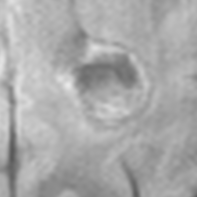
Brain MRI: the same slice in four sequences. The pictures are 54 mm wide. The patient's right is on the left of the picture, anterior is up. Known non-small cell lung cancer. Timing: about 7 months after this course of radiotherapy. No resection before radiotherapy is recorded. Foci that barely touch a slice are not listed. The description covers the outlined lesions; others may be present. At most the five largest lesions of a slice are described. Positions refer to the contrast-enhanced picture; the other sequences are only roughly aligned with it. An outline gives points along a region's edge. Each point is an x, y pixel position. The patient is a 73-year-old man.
Unenhanced T1-weighted image.
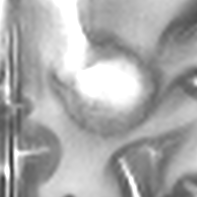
T2-weighted image.
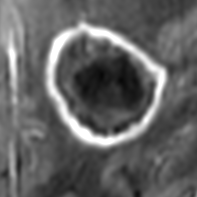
Post-contrast T1-weighted image.
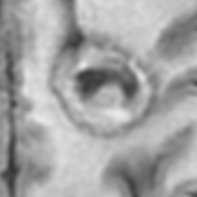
FLAIR image.
A ring-enhancing lesion, 37 × 32 mm, lies in the left frontoparietal region. It enhances as a rim around a necrotic center. T2/FLAIR-bright signal around it, in keeping with edema, spans 72 × 68 mm. Location in the picture: outline 79,19 126,35 171,72 163,110 128,145 79,145 45,95 48,45.